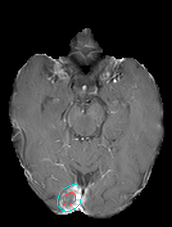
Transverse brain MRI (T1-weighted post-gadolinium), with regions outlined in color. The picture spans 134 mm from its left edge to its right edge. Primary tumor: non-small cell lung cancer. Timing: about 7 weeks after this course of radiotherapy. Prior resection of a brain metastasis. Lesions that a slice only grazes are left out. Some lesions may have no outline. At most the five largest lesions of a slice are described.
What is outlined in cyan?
Enhancing tissue at the site of surgery near the tentorium on the right measures 23 × 18 mm. Its center does not enhance.
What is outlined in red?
The non-enhancing core, 11 × 9 mm.